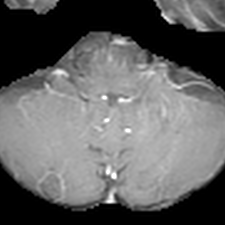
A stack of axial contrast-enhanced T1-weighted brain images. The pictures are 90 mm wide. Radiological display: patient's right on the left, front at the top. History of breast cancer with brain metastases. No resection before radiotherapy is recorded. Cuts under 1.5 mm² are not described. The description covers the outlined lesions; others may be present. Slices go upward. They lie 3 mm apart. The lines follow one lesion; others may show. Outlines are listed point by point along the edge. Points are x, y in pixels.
Slice 1: the lesion has no outline here.
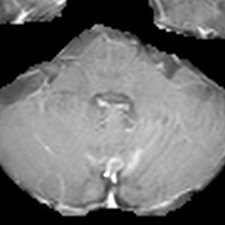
Slice 2: 21 × 10 mm, faint, outline 89,139 98,139 102,145 111,149 131,149 134,157 121,166 95,164 84,156 84,144.
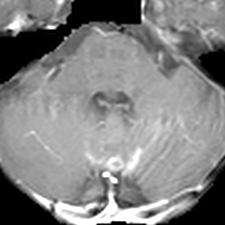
Slice 3: 31 × 18 mm, faint, outline 148,121 156,125 154,138 130,169 105,169 87,159 84,153 85,139 90,136 122,139.
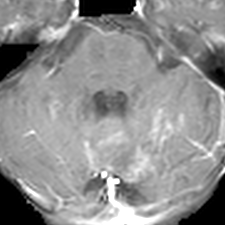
Slice 4: 39 × 23 mm, faint, outline 160,119 171,124 171,136 138,181 92,171 75,146 89,134 112,134.
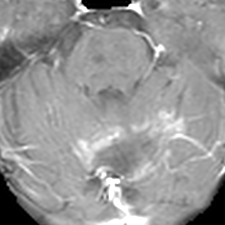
Slice 5: 46 × 24 mm, faint, outline 159,109 175,109 176,118 185,125 159,148 147,169 130,178 93,166 81,167 74,153 75,141 86,141 97,129 145,119.
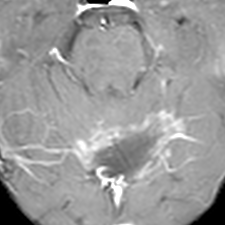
Slice 6: 42 × 22 mm, faint, outline 150,111 167,111 173,116 171,136 160,154 122,180 100,174 77,159 79,139 117,124 133,124.
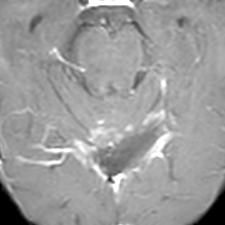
Slice 7: 28 × 16 mm, faint, outline 150,111 154,113 154,140 132,159 125,159 115,151 94,146 89,141 92,134 105,126 136,127.
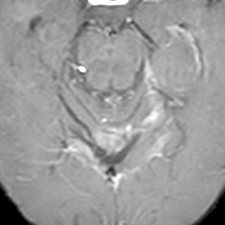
Slice 8: the lesion has no outline here.
{"lesion": "enhancing mass in the cerebellum on both sides of the midline", "size": "46 × 24 mm axial, 20 mm high, 7.9 mL"}